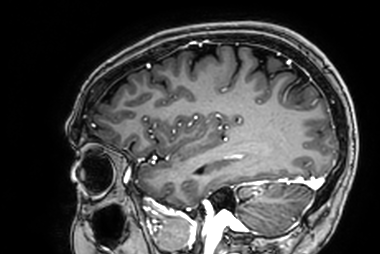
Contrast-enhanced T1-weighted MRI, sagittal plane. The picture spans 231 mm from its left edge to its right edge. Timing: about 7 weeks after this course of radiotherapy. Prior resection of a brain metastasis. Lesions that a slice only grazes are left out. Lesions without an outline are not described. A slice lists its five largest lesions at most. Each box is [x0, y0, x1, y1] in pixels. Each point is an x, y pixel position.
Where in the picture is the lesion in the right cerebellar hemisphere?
Box [249, 186, 264, 198].
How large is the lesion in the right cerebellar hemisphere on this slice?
About 9 × 8 mm.